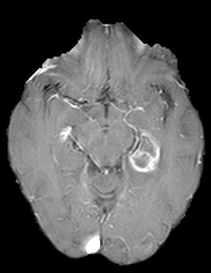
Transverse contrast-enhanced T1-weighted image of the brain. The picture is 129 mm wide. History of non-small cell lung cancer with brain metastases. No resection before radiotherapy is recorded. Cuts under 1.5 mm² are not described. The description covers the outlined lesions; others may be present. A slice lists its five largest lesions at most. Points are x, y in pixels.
There is an enhancing lesion in the left cerebral hemisphere, measuring 26 × 21 mm. It is partly non-enhancing, probably from necrosis. Location in the picture: (146, 158).